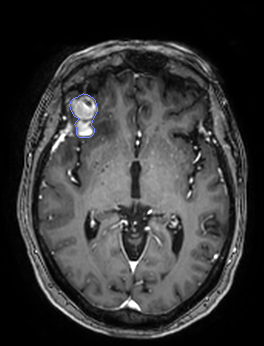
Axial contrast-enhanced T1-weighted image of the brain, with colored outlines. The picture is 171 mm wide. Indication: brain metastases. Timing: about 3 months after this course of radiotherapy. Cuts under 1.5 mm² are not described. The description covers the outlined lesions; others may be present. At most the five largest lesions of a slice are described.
Blue: tumor.
- An enhancing mass, 28 × 17 mm, lies in the right frontotemporal region.